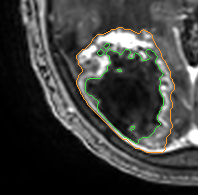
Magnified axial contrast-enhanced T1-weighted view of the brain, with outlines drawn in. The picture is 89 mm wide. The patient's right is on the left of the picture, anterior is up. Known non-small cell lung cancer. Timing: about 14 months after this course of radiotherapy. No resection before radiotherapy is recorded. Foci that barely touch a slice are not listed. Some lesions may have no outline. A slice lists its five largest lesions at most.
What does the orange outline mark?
A ring-enhancing metastasis in the right cerebral hemisphere measures 60 × 41 mm. It is partly non-enhancing, probably from necrosis.
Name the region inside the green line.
The necrotic core, 44 × 36 mm.